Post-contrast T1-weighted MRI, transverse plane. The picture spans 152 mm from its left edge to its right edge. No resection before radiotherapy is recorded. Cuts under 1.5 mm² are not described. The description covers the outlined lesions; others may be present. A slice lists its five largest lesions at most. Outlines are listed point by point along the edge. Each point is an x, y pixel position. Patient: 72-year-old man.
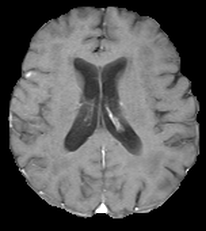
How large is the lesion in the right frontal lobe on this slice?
About 9 × 5 mm.
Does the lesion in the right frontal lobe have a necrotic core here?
No necrotic core is outlined in it.
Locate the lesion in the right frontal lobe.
Outline (32, 70) (35, 72) (35, 75) (33, 77) (29, 77) (25, 79) (24, 78) (25, 74).